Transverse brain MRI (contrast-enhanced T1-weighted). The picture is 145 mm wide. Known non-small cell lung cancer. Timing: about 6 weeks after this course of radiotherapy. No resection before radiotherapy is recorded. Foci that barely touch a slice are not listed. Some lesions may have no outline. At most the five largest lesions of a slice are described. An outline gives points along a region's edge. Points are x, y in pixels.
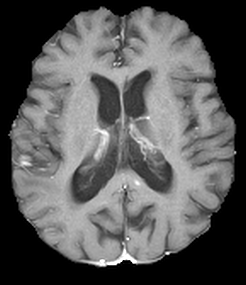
- Two lesions are outlined on this slice.
- An enhancing lesion, 9 × 8 mm, lies in the right temporal lobe. Position: outline 20,154 27,154 30,156 29,166 22,167 17,163 16,158.
- An enhancing metastasis, 6 × 5 mm, lies in the left cerebral hemisphere. In the picture: outline 135,177 141,182 139,187 135,187 132,184.